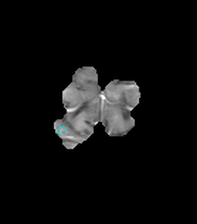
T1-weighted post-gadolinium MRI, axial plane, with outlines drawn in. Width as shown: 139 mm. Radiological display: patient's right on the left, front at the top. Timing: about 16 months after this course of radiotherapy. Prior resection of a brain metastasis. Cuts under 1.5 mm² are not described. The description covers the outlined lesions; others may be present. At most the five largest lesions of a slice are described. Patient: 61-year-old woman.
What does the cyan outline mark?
There is a lesion at the surface of the right frontoparietal region, measuring 6 × 4 mm. It barely stands out from the surrounding brain here.